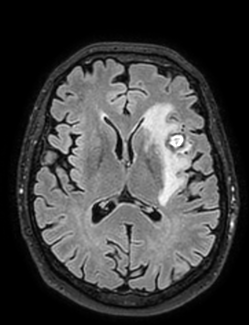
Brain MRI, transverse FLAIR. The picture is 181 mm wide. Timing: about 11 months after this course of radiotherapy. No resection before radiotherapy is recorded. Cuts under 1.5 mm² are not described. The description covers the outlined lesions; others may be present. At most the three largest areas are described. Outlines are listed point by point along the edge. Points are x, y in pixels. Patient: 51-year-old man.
{"edema 1": "74 × 39 mm in the left cerebral hemisphere; outline 156,104 171,104 174,112 168,118 182,125 180,131 173,129 164,137 164,146 175,154 185,146 187,139 192,144 191,150 185,153 190,156 191,165 183,171 186,176 184,186 165,206 158,201 163,189 162,165 155,147 147,145 148,137 140,127 144,113"}